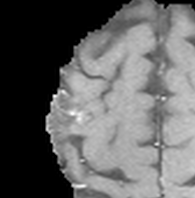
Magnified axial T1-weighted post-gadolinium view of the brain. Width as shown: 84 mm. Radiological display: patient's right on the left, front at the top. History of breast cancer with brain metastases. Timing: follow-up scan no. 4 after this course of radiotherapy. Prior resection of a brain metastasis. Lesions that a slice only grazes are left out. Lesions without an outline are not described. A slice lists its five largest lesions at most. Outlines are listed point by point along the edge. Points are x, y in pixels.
- In the right frontoparietal region there is outlined tissue at the site of surgery, 12 × 7 mm. Its enhancement is faint at this level. Position: outline 64,108 79,108 85,113 87,119 80,124 70,122 62,112.